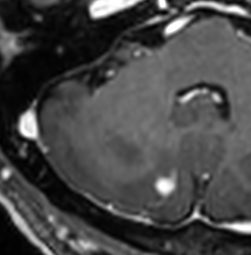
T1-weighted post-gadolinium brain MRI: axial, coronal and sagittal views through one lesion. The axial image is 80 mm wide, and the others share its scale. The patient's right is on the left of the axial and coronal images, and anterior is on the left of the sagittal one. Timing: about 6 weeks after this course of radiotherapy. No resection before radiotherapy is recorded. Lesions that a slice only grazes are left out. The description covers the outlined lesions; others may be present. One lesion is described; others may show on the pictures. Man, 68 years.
Axial: 10 × 9 mm.
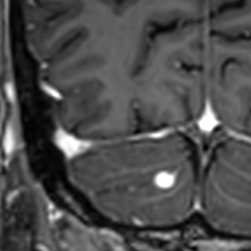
Coronal: 10 × 8 mm.
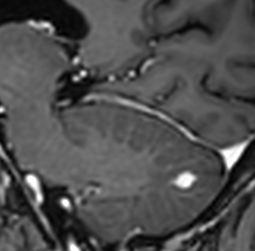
Sagittal: 11 × 7 mm.
- There is an enhancing nodule in the right cerebellar hemisphere.
- Overall size: 10 × 9 mm axially, 7 mm craniocaudally; volume 0.33 mL.